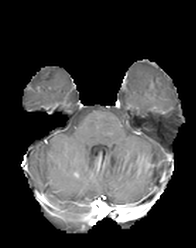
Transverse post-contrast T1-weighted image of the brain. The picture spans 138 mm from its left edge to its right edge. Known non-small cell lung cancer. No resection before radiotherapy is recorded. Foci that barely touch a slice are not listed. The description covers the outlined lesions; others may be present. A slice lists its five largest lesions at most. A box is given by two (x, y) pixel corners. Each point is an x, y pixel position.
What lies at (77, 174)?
There is an enhancing nodule in the right cerebellar hemisphere, measuring 6 × 5 mm.
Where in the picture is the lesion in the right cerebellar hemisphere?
Box (73, 171)-(81, 178).
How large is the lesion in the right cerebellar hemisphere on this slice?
About 6 × 5 mm.